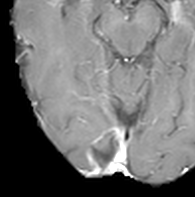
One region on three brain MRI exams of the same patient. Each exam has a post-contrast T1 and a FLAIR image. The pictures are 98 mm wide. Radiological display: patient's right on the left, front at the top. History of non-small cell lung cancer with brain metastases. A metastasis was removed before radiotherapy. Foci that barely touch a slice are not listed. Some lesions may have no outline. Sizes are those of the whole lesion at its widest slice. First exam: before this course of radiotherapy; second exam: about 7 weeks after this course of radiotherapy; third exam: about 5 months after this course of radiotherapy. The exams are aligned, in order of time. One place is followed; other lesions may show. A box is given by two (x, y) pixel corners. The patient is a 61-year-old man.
First exam: 27 × 18 mm, 4.5 mL, box (85, 130)-(121, 172).
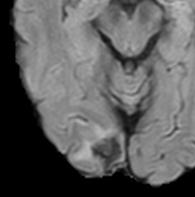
First exam, FLAIR: edema 12 × 7 mm at this level, 2.6 mL in all.
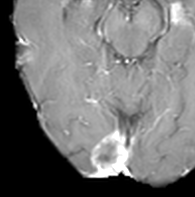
Second exam: 24 × 19 mm, 3.1 mL, box (89, 130)-(128, 174).
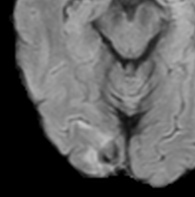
Second exam, FLAIR: edema 20 × 9 mm at this level, 1.5 mL in all.
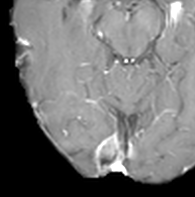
Third exam: 8 × 6 mm, 0.05 mL, box (109, 131)-(122, 144).
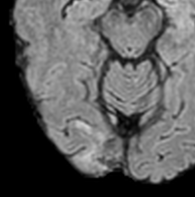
Third exam, FLAIR image.
Findings: Target: enhancing tissue at the operated site in the right occipital lobe. On the second exam, it measures 24 mm, previously 27 mm (volume 4.5 to 3.1 mL). On the third exam, it has shrunk from 24 to 8 mm. Over the same time the edema decreased from 2.6 to 0 mL.
Impression: Smaller lesion in the right occipital lobe.